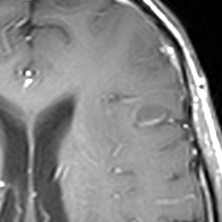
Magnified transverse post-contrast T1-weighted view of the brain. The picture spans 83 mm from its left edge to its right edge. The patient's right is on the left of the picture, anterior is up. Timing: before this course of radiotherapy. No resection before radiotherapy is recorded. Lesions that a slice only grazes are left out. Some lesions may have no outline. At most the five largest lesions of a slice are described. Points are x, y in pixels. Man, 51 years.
Findings: A poorly enhancing lesion, 12 × 3 mm, lies in the left frontal lobe. In the picture: (158, 120).
Impression: Faint lesion in the left frontal lobe.